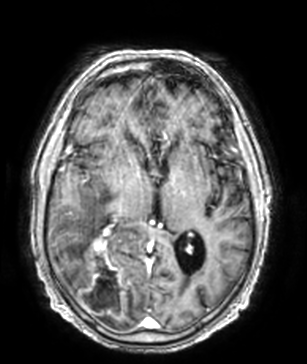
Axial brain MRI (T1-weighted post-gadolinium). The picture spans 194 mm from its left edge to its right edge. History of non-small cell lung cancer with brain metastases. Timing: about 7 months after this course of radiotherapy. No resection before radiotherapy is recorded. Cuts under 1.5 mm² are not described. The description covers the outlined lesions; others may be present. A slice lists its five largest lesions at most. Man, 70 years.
In the right cerebral hemisphere there is a ring-enhancing metastasis, 56 × 36 mm. It enhances as a rim around a necrotic center.